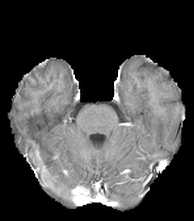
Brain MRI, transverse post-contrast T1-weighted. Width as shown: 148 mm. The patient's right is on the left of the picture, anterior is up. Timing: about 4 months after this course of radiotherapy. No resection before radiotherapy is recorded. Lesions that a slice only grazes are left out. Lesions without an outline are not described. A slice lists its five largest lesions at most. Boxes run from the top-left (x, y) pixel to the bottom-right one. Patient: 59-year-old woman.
A metastasis, 6 × 5 mm, lies near the tentorium on the right. In the picture: box (63, 169) to (68, 176).